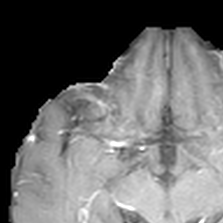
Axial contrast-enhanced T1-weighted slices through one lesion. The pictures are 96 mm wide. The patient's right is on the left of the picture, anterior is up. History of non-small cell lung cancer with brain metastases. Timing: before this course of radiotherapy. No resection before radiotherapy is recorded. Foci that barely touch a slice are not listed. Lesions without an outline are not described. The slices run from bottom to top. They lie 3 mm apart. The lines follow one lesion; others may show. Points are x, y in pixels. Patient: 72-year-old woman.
Slice 1: the lesion has no outline here.
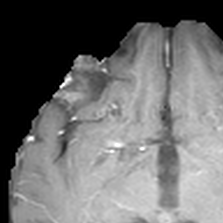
Slice 2: 26 × 20 mm, with a necrotic core, (86, 80).
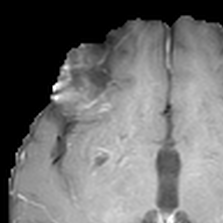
Slice 3: 33 × 23 mm, with a necrotic core, (87, 76).
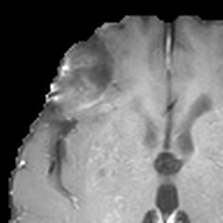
Slice 4: 39 × 24 mm, with a necrotic core, (90, 70).
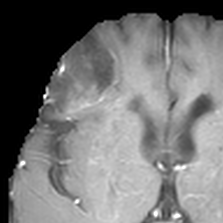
Slice 5: 45 × 27 mm, with a necrotic core, (89, 71).
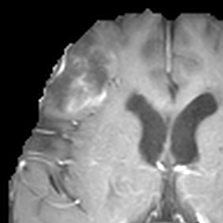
Slice 6: 42 × 25 mm, with a necrotic core, (82, 80).
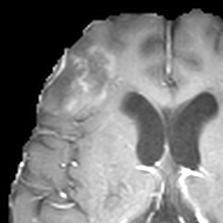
Slice 7: 36 × 26 mm, with a necrotic core, (81, 79).
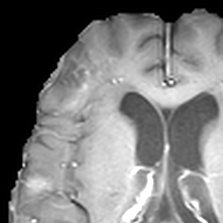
Slice 8: 34 × 18 mm, with a necrotic core, (80, 69).
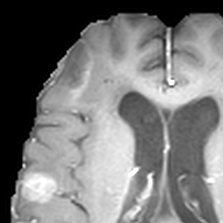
Slice 9: 26 × 15 mm, with a necrotic core, (74, 74).
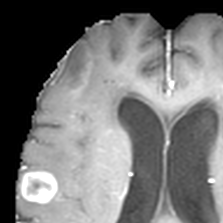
Slice 10: 24 × 13 mm, with a necrotic core, (76, 75).
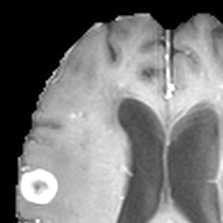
Slice 11: the lesion has no outline here.
{"lesion": "lesion in the right frontal lobe", "size": "45 × 27 mm axial, 27 mm high, 14 mL", "necrotic core": "17%"}